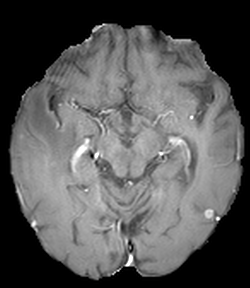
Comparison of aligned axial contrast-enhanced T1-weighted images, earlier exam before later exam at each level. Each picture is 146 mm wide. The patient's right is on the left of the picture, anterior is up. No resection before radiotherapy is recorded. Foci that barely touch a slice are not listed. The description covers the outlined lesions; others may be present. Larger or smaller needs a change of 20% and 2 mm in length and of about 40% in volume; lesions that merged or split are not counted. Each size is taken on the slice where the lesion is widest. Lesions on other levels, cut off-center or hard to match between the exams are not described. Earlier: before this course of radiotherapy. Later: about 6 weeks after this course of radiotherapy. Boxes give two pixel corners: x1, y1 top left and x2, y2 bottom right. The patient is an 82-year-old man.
Level 1, earlier: lesion in the left temporo-occipital region, 7 mm, box x1=205 y1=208 x2=214 y2=219.
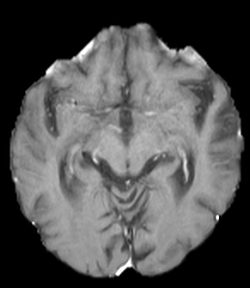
Level 1, later: the lesion in the left temporo-occipital region has no outline now; it measured 7 mm.
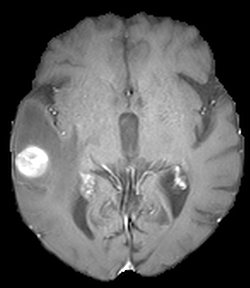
Level 2, earlier: lesion in the right temporoparietal region, 23 mm, box x1=15 y1=143 x2=49 y2=178.
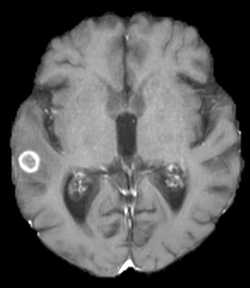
Level 2, later: the lesion in the right temporoparietal region has shrunk from 23 to 15 mm, box x1=17 y1=150 x2=41 y2=173.
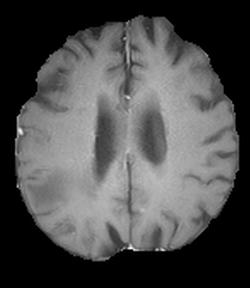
Level 3, earlier: lesion in the left parietal lobe, 5 mm, faint, box x1=139 y1=208 x2=146 y2=214.
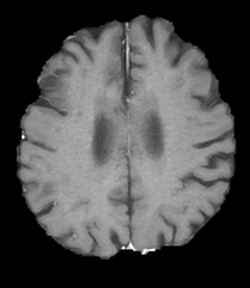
Level 3, later: the lesion in the left parietal lobe is no longer outlined (previously 5 mm).
Among the lesions described: one smaller and two no longer outlined.